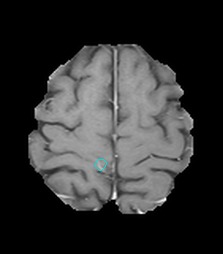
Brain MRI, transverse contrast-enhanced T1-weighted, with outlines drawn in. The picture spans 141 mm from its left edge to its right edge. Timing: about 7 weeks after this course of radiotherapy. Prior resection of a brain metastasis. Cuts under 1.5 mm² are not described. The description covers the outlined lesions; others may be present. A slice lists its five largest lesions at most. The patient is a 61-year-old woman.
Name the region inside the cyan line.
A faint lesion, 7 × 7 mm, lies at the surface of the right frontoparietal region.